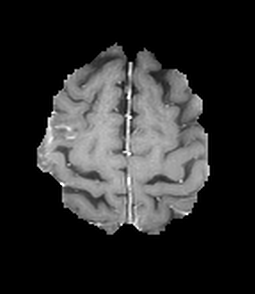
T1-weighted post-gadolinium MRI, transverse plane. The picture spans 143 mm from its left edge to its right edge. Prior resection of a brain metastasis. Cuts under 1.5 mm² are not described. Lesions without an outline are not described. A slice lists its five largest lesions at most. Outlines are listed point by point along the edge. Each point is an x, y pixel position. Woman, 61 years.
Outlined tissue at the operated site, 18 × 13 mm, lies in the right frontoparietal region. It barely stands out from the surrounding brain here. In the picture: outline 58,122 70,124 77,132 77,136 65,144 47,144 48,130 53,123.